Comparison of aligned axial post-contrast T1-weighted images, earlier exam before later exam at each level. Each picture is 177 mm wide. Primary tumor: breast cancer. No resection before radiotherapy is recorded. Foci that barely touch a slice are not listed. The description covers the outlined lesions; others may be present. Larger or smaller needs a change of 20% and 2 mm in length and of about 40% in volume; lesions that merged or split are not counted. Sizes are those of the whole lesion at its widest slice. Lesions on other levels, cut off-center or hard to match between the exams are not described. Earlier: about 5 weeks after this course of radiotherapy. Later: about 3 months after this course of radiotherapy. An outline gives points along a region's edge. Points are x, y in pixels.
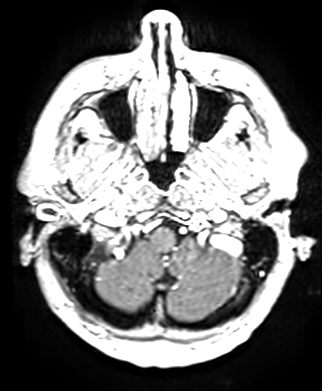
Level 1, earlier: lesion in the left cerebellar hemisphere, 10 mm, faint, outline 194,250 199,250 201,252 201,257 196,262 188,263 187,262 188,256.
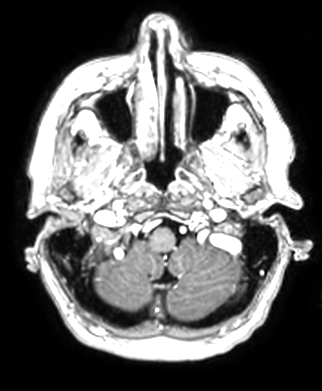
Level 1, later: the lesion in the left cerebellar hemisphere is not outlined any more (10 mm before).
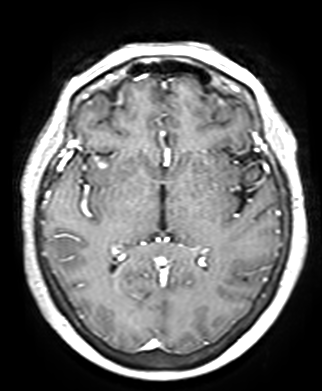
Level 2, earlier: lesion in the right fronto-insular region, 12 mm, outline 99,155 108,163 108,169 101,170 94,163 94,158.
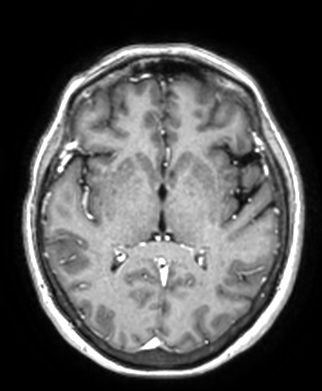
Level 2, later: the lesion in the right fronto-insular region has shrunk from 12 to 6 mm (volume 0.32 to 0.05 mL), outline 100,165 107,166 109,170 103,174.
Findings: Outlined metastases on the whole exam: two earlier, one now. Their volume is 0.05 mL, previously 0.43 mL. Among the lesions described: one smaller and one no longer outlined.